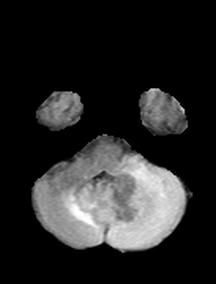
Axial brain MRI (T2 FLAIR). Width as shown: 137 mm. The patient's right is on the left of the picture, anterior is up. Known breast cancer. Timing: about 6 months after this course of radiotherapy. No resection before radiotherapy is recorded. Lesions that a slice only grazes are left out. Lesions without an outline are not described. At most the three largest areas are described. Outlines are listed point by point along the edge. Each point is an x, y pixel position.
Bright signal of 61 × 43 mm, edema or treatment change, lies around a 39 × 33 mm lesion in the left cerebellar hemisphere. Extent of the bright signal: outline 139,162 162,167 177,177 183,186 183,208 171,228 156,242 142,247 109,245 107,234 113,226 98,220 99,209 106,209 119,223 127,226 136,222 139,215 146,214 161,196 162,187 157,182 139,180 129,172. An area of bright signal 25 × 10 mm across, edema or treatment change, touches no outlined lesion on this slice. Extent of the bright signal: outline 68,194 72,194 77,205 94,219 94,224 83,223 68,212 66,205.